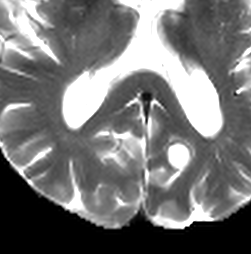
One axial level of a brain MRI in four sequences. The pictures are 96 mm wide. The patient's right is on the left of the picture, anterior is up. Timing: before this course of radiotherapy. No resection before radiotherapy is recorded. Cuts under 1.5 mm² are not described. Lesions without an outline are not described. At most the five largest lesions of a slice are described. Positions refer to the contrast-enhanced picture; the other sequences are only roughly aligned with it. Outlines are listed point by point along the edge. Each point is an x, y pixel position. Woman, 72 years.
T2-weighted image.
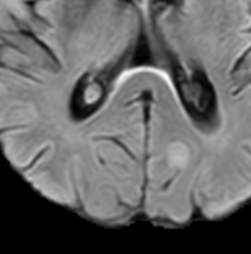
T2 FLAIR image.
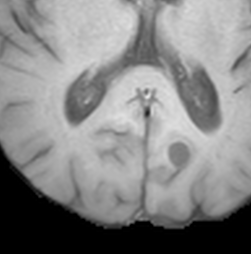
Unenhanced T1-weighted image.
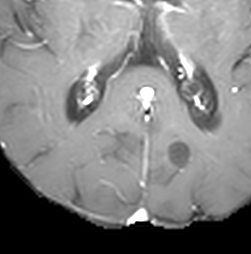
Contrast-enhanced T1-weighted image.
In the left parieto-occipital region there is a metastatic lesion, 14 × 11 mm. There is no edema around it at this level. Position: outline 171,137 180,137 192,146 193,155 185,172 174,171 166,162 166,147.